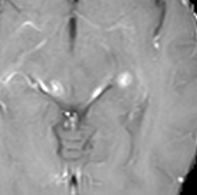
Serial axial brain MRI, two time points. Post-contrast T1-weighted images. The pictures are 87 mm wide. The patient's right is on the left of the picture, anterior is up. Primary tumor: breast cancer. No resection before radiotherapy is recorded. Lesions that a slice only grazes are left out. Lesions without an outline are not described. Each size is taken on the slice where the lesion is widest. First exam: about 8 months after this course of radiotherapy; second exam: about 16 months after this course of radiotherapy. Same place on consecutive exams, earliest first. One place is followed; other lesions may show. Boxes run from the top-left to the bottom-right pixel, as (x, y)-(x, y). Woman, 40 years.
First exam: 9 × 8 mm, 0.30 mL, box (117, 70)-(135, 88).
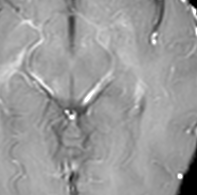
Second exam: no lesion outlined at this place.
Target: a lesion in the left cerebral hemisphere. On the second exam, it is not outlined any more (9 mm before).